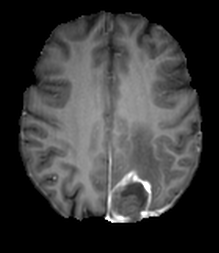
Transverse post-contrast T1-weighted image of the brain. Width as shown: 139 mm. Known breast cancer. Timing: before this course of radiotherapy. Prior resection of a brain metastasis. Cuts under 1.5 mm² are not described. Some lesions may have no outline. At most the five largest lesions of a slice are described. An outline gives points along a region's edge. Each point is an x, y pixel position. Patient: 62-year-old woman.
- Enhancing tissue at the operated site in the left parieto-occipital region measures 37 × 29 mm. Its center does not enhance. Position: outline 132,168 154,187 155,199 146,216 112,223 106,218 108,196.